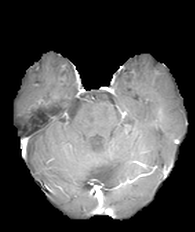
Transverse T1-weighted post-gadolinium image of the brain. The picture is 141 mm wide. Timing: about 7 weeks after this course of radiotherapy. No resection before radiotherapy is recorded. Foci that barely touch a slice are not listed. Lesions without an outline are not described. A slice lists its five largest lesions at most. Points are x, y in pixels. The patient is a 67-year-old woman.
- A lesion, 42 × 22 mm, lies in the medial cerebellum, mostly on the left. Its enhancement is faint at this level. Position: (108, 169).